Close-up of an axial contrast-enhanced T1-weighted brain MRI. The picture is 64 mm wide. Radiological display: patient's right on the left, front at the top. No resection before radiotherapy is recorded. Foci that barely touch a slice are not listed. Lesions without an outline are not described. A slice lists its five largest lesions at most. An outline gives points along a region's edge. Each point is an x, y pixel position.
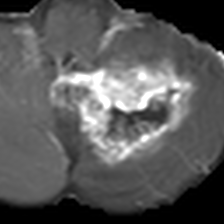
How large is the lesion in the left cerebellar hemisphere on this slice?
About 42 × 31 mm.
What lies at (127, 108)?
An enhancing mass, 42 × 31 mm, lies in the left cerebellar hemisphere. A small part of it does not enhance.